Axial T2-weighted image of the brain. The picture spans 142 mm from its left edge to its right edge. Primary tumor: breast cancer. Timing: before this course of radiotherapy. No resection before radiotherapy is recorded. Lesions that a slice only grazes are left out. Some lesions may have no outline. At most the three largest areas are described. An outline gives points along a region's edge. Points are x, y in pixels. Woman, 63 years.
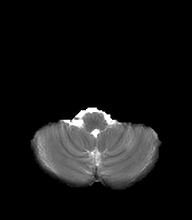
{"edema 1": "20 × 11 mm in the left cerebellar hemisphere; outline 133,130 139,134 139,142 133,148 120,152 118,146 122,143 123,147 125,148 132,141 131,136 127,132"}